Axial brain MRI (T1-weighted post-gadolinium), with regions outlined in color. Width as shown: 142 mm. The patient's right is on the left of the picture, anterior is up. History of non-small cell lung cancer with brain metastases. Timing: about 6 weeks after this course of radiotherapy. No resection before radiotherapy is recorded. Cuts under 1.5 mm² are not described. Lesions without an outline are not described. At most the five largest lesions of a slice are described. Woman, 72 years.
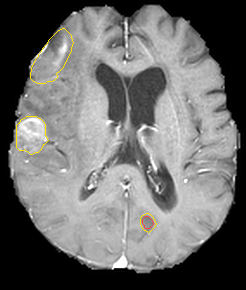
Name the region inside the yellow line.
An enhancing mass in the right frontoparietal region measures 22 × 20 mm. A lesion in the right frontal lobe measures 35 × 16 mm. Its enhancement is faint at this level. In the left parieto-occipital region there is a metastatic lesion, 10 × 9 mm.
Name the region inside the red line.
The necrotic core, 7 × 6 mm.